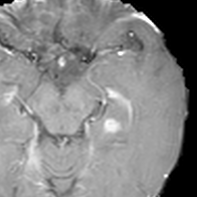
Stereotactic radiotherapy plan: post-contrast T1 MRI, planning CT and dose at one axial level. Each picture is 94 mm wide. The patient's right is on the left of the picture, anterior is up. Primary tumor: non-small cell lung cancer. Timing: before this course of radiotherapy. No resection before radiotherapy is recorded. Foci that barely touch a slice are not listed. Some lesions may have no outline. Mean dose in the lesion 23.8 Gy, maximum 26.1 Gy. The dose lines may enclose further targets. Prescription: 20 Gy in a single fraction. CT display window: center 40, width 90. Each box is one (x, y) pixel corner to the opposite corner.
An enhancing lesion in the left temporal lobe measures 10 × 9 mm. Location in the picture: box (102, 118) to (123, 135).
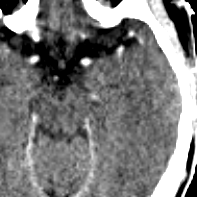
Planning CT at the same level.
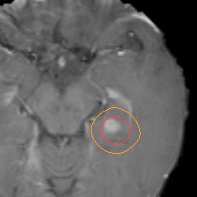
MRI with isodose lines: the red line is the prescription dose and the orange line half of it.
On this slice all or nearly all of the lesion lies inside the prescription line. The prescription dose covers 93% of the lesion's volume. The half-dose line encloses 23 × 22 mm on this slice.